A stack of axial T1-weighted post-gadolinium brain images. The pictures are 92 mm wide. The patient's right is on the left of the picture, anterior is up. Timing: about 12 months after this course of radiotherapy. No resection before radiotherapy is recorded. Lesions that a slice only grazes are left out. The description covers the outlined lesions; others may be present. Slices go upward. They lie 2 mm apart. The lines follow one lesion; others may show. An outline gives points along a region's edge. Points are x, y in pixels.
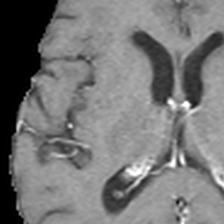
Slice 1: the lesion has no outline here.
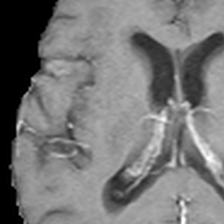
Slice 2: 10 × 7 mm, faint, outline (56, 60) (62, 60) (70, 68) (70, 74) (67, 77) (52, 75) (48, 72) (48, 65).
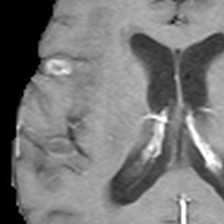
Slice 3: 10 × 7 mm, outline (51, 60) (66, 62) (70, 66) (70, 73) (68, 75) (49, 75) (45, 67).
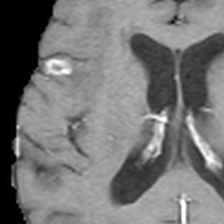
Slice 4: 12 × 8 mm, outline (49, 60) (64, 60) (72, 68) (72, 74) (49, 75) (45, 70) (45, 64).
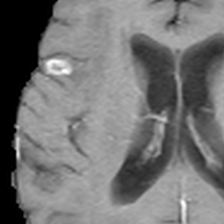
Slice 5: 12 × 8 mm, outline (49, 60) (64, 60) (72, 68) (72, 74) (49, 75) (45, 70) (45, 64).
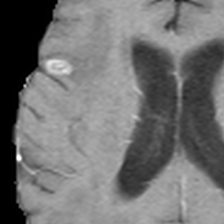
Slice 6: 12 × 8 mm, outline (49, 60) (67, 60) (70, 64) (71, 73) (68, 75) (50, 74) (44, 68) (45, 63).
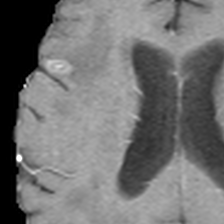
Slice 7: 10 × 7 mm, faint, outline (51, 60) (64, 60) (71, 67) (70, 72) (66, 75) (54, 75) (48, 69) (48, 63).
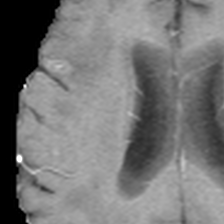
Slice 8: 9 × 6 mm, faint, outline (54, 60) (64, 60) (71, 69) (63, 75) (51, 72) (48, 65).
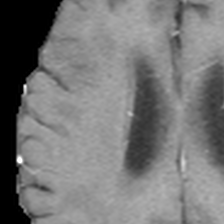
Slice 9: the lesion has no outline here.
Findings: There is a metastasis in the right frontal lobe. It measures 12 × 8 mm in the axial plane and 15 mm in total height, with a volume of 0.74 mL.